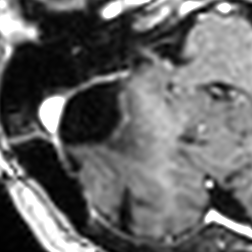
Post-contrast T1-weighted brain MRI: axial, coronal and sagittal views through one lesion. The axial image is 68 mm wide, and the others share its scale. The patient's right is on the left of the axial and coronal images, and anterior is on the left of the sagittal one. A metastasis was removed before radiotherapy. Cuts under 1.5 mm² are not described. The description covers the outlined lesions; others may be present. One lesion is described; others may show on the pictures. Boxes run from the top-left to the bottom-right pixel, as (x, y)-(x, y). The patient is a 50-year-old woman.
Axial: 7 × 3 mm, faint, box (124, 80)-(139, 102).
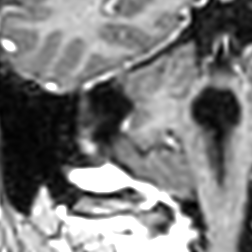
Coronal: 4 mm, faint, box (126, 124)-(139, 139).
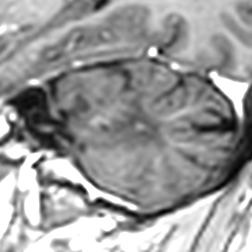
Sagittal: 7 × 5 mm, faint, box (80, 124)-(102, 140).
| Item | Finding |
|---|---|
| Lesion | outlined tissue at the operated site at the surface of the right cerebellar hemisphere |
| Size | 7 × 3 mm axial, 4 mm high, 0.06 mL |